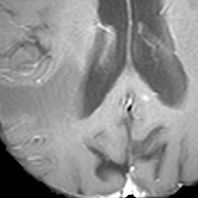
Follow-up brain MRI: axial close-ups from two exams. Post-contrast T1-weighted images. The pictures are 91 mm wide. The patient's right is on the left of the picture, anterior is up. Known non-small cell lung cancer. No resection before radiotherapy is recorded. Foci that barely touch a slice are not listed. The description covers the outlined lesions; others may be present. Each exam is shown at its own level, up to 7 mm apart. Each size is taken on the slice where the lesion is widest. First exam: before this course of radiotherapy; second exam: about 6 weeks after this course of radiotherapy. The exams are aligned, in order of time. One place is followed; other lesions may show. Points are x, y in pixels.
First exam: 6 × 5 mm, 0.08 mL, faint, (143, 96).
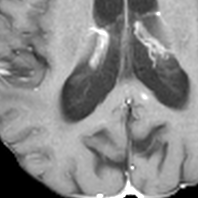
Second exam: 6 × 5 mm, 0.11 mL, (141, 94).
{"lesion": "lesion in the left cerebral hemisphere", "second exam": "measures 6 mm against 6 mm before (volume 0.08 to 0.11 mL)"}